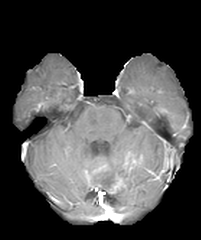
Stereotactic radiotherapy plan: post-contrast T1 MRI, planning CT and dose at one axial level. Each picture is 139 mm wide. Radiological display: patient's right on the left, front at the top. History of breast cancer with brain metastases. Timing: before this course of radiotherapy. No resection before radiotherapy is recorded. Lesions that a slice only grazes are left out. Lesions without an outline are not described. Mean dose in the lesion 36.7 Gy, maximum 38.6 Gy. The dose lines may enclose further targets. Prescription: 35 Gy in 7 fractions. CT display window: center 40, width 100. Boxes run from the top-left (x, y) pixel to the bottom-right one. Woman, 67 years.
A faint lesion in the cerebellum on both sides of the midline measures 39 × 25 mm. In the picture: box (82, 158) to (136, 193).
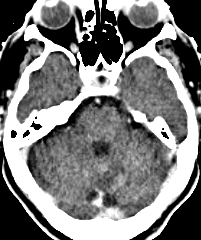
Planning CT at the same level.
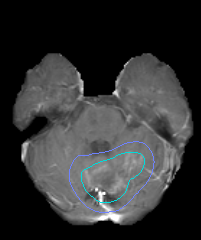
MRI with isodose lines: the cyan line is the prescription dose and the blue line half of it.
- On this slice all or nearly all of the lesion lies inside the prescription line.
- The prescription dose covers 90% of the lesion's volume.
- The half-dose line encloses 60 × 45 mm on this slice.